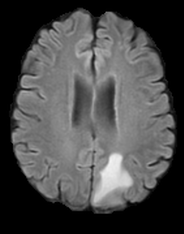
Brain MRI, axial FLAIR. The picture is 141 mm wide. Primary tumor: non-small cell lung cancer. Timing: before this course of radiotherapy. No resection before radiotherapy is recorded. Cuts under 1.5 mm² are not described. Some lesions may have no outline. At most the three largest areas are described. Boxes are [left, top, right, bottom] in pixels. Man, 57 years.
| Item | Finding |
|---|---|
| Edema 1 | 41 × 26 mm in the left parieto-occipital region; box [95, 154, 133, 203] |